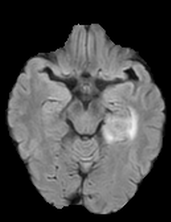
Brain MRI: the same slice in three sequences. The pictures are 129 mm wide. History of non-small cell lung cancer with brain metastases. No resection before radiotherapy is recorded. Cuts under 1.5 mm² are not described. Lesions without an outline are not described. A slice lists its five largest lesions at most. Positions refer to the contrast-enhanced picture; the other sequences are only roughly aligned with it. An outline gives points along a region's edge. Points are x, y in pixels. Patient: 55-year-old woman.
T2 FLAIR image.
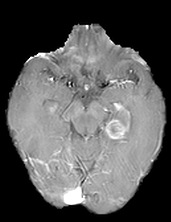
Post-contrast T1-weighted image.
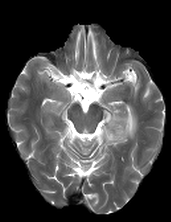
T2-weighted image.
- A metastasis, 31 × 23 mm, lies in the left cerebral hemisphere. It is partly non-enhancing, probably from necrosis. Edema of 22 × 8 mm is outlined next to it on this slice. Location in the picture: outline (113, 100) (122, 102) (132, 113) (131, 129) (122, 140) (110, 139) (104, 132) (104, 125) (109, 124) (114, 116).